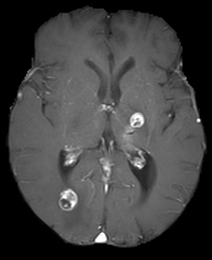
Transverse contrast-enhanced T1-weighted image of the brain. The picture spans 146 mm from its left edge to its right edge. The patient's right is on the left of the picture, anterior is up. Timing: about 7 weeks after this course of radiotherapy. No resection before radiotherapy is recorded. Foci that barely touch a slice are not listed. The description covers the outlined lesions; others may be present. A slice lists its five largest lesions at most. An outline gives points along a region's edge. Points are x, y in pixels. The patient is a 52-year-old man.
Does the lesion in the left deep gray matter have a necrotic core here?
No necrotic core is outlined in it.
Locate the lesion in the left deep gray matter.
Outline 135,111 141,111 145,115 145,124 141,127 130,126 130,116.
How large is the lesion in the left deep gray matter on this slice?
About 13 × 11 mm.